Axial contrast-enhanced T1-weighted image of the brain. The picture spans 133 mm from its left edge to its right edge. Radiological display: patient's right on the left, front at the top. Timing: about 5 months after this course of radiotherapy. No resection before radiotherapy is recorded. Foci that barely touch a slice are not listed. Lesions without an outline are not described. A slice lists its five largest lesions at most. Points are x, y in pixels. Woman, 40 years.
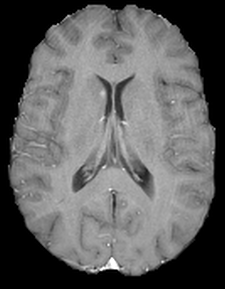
There is an enhancing nodule in the right cerebral hemisphere, measuring 5 mm. Position: (102, 93).